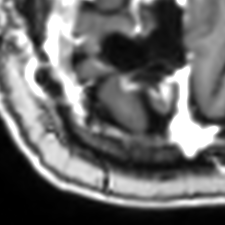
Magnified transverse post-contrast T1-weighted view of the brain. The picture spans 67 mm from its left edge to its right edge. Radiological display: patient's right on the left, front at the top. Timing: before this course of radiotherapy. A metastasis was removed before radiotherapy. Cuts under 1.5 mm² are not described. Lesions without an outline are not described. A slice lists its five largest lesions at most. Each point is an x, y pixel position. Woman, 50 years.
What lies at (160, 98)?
There is enhancing tissue at the site of surgery over the right frontoparietal region, measuring 35 mm from end to end in three parts in the part shown.